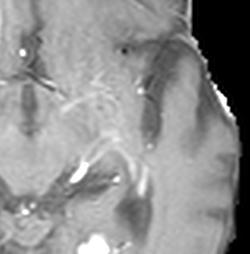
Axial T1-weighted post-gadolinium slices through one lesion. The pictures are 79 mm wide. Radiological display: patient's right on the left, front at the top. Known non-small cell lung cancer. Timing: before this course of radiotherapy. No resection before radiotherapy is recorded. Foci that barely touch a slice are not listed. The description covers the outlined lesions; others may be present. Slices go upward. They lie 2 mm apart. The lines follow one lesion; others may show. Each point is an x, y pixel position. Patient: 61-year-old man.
Slice 1: the lesion has no outline here.
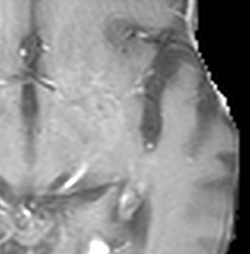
Slice 2: 7 × 5 mm, faint, (152, 158).
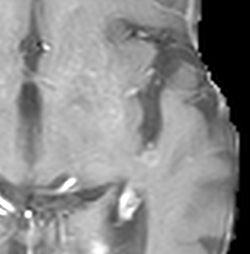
Slice 3: 7 × 6 mm, faint, (152, 160).
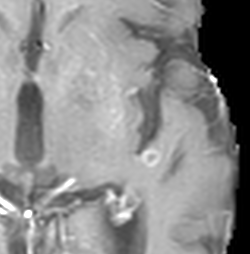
Slice 4: 7 × 7 mm, faint, (151, 158).
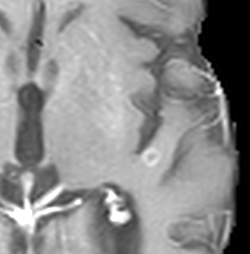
Slice 5: 7 × 6 mm, faint, (150, 158).
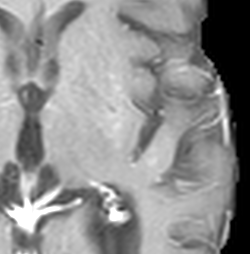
Slice 6: 6 × 5 mm, faint, (152, 161).
The images show an enhancing metastasis in the left temporo-insular region. It measures 7 × 7 mm in the axial plane and 10 mm in total height, with a volume of 0.29 mL.